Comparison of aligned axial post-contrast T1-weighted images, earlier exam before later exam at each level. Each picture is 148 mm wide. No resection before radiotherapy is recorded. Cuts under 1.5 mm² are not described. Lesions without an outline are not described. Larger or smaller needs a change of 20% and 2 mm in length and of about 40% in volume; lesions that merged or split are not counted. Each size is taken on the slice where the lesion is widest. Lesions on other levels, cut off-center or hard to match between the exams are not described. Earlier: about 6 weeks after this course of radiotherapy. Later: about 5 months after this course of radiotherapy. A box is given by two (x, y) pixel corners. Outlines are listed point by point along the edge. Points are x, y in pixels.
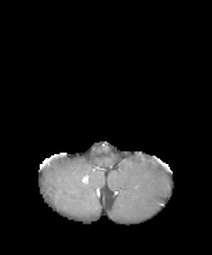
Level 1, earlier: lesion in the right cerebellar hemisphere, 9 mm, outline (85, 173) (91, 176) (88, 185) (80, 182).
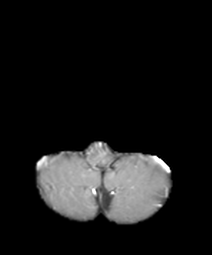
Level 1, later: the lesion in the right cerebellar hemisphere is smaller: 2 mm, previously 9 mm, box (83, 174)-(85, 177).
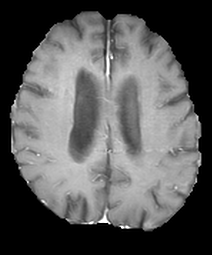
Level 2, earlier: no lesion outlined.
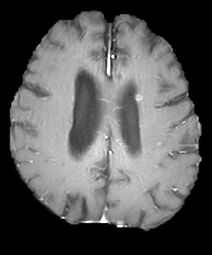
Level 2, later: the lesion in the left frontal lobe is new, measuring 6 mm, outline (137, 93) (144, 96) (142, 101) (134, 100); the lesion in the left frontoparietal region was not there before and measures 4 mm, box (157, 141)-(161, 146).
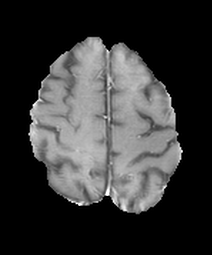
Level 3, earlier: lesion in the right frontoparietal region, 4 mm, faint, box (88, 156)-(93, 161).
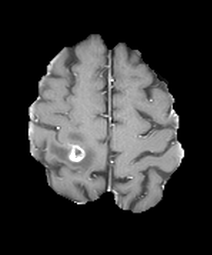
Level 3, later: the lesion in the right frontoparietal region is larger: 18 mm, previously 4 mm (volume 0.03 to 2.2 mL), outline (70, 144) (78, 144) (86, 152) (85, 158) (80, 161) (71, 161) (68, 158) (71, 152).
- Among the lesions described: one larger, one smaller and two new.